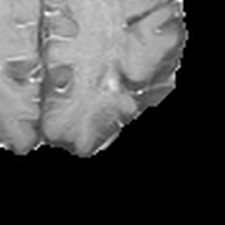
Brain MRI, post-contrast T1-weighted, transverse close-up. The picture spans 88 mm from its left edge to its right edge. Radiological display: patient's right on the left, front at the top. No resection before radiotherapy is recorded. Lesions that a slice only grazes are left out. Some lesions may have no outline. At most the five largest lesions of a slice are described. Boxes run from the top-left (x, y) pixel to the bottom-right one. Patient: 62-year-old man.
Findings: A lesion, 9 × 8 mm, lies in the left parietal lobe. It is faint on this slice. Location in the picture: box (99, 73) to (118, 95).
Impression: Faint lesion in the left parietal lobe.